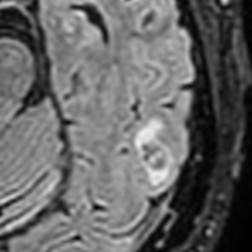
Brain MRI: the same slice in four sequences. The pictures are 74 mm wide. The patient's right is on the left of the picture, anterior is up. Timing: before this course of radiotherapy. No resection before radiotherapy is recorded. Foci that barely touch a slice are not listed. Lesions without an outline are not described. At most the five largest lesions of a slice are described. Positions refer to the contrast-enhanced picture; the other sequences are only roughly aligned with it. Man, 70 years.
T2 FLAIR image.
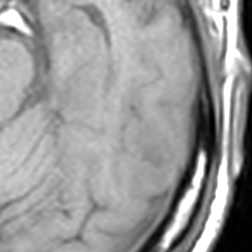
Unenhanced T1-weighted image.
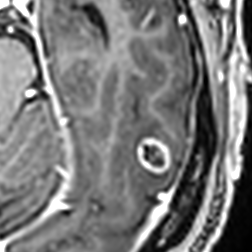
Contrast-enhanced T1-weighted image.
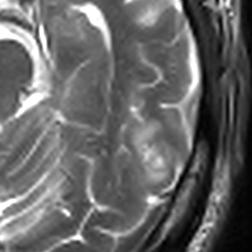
T2-weighted image.
{"lesion 1": "enhancing lesion in the left temporal lobe, 13 × 11 mm, necrotic center"}